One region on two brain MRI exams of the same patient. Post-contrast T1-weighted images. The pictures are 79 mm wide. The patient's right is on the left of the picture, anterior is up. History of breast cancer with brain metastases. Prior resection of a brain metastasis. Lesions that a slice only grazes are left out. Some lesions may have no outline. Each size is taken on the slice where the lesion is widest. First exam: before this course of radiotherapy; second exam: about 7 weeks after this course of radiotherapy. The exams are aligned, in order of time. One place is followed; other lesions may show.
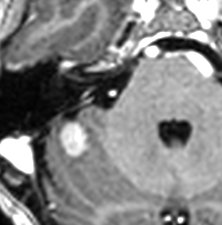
First exam: 14 × 12 mm, 0.76 mL.
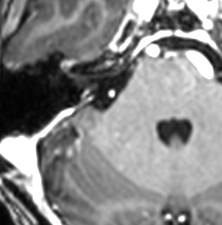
Second exam: 11 × 4 mm, 0.18 mL.
- The images follow enhancing tissue at the site of surgery in the right cerebellar hemisphere.
- On the second exam, it measures 11 mm, previously 14 mm (volume 0.76 to 0.18 mL).